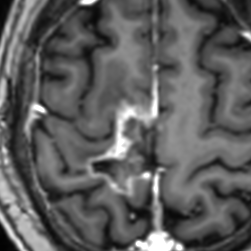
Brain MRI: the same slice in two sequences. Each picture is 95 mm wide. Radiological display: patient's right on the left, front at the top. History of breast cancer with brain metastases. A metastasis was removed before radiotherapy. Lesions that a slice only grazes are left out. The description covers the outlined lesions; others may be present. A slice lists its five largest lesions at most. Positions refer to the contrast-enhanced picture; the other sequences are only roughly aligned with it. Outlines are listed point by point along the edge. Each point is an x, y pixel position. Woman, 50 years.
Post-contrast T1-weighted image.
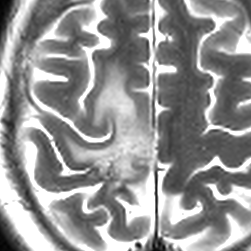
T2-weighted image.
{"lesion 1": "enhancing tissue at the operated site over the right frontoparietal region, 36 mm long and up to 6 mm thick, edema 26 × 18 mm beside it; outline 123,103 142,108 150,114 150,122 130,119 124,130 124,134 131,140 126,157 120,161 107,158 93,164 92,168 99,173 107,174 123,189 126,186 126,177 133,176 137,186 134,197 117,195 100,179 93,179 86,174 86,159 105,152 112,146 115,140 115,115"}